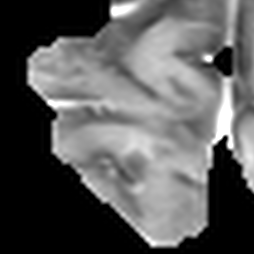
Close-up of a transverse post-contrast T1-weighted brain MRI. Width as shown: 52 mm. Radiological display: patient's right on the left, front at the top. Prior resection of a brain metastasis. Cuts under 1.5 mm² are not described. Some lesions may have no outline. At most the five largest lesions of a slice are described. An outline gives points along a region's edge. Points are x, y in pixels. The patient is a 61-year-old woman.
Findings: In the right frontoparietal region there is a poorly enhancing lesion, 12 × 10 mm. In the picture: outline 131,135 165,157 160,182 145,195 127,194 114,171 114,157.
Impression: Faint lesion in the right frontoparietal region.